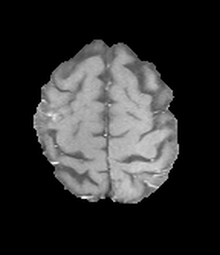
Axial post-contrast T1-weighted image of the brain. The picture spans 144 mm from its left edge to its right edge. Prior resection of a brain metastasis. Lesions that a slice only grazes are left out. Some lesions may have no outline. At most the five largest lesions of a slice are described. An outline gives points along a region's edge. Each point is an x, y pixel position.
In the right frontoparietal region there is outlined tissue at the site of surgery, 9 × 6 mm. It is faint on this slice. In the picture: outline 47,111 53,111 57,113 58,119 55,122 51,121 46,115.